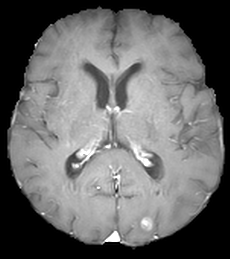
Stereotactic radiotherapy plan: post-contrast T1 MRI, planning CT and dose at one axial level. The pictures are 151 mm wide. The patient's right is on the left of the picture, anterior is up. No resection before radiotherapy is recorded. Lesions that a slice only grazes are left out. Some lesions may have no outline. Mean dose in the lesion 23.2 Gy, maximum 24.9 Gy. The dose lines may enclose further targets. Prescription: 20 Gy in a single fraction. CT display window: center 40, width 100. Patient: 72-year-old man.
There is an enhancing metastasis in the left parieto-occipital region, measuring 10 × 10 mm.
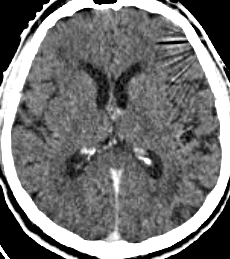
Planning CT at the same level.
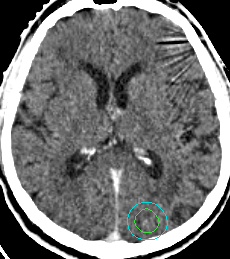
CT with isodose lines: the green line is the prescription dose and the cyan line half of it.
Findings: On this slice all or nearly all of the lesion lies inside the prescription line. The prescription dose covers 91% of the lesion's volume. The half-dose line encloses 26 × 24 mm on this slice.